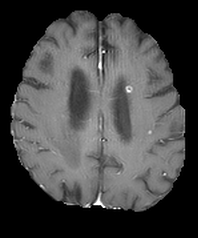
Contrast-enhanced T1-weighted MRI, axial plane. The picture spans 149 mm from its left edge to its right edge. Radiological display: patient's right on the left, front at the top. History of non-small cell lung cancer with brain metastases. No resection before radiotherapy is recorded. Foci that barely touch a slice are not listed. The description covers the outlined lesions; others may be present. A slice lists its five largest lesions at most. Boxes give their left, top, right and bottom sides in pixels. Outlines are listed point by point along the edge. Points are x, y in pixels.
Two lesions are outlined on this slice. There is a metastasis in the left frontal lobe, measuring 6 × 6 mm. Position: outline (128, 84) (134, 88) (131, 94) (125, 91). An enhancing metastasis in the left frontoparietal region measures 3 mm. In the picture: box left=148, top=130, right=152, bottom=134.